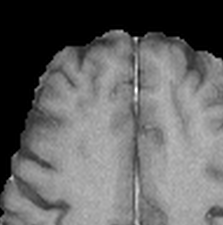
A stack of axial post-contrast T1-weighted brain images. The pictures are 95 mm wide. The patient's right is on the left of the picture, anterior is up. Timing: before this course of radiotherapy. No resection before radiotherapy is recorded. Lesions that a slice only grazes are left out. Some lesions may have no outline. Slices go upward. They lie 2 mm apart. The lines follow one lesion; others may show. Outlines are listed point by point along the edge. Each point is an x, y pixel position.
Slice 1: the lesion has no outline here.
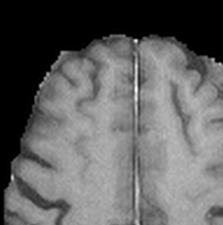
Slice 2: 8 × 6 mm, faint, outline 151,130 161,131 166,139 163,142 150,142 148,134.
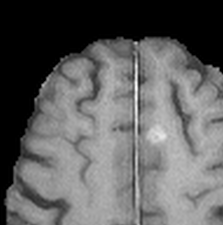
Slice 3: 10 × 10 mm, outline 156,123 163,124 170,131 168,141 162,145 155,145 147,139 147,129.
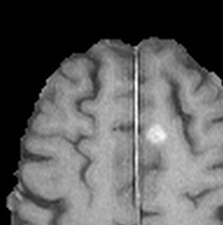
Slice 4: 9 × 8 mm, outline 152,126 163,126 166,132 164,145 156,145 147,137 147,131.
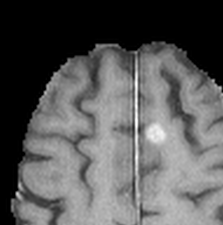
Slice 5: 11 × 9 mm, outline 151,122 161,124 166,132 166,141 162,145 148,141 144,135.
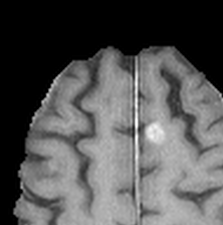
Slice 6: 9 × 7 mm, outline 152,124 156,124 161,129 161,133 165,139 159,144 152,142 147,137 147,129.
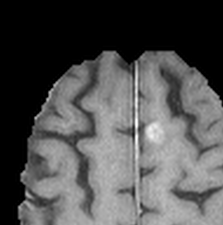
Slice 7: 9 × 8 mm, outline 154,121 163,128 163,135 158,142 150,142 144,133 147,124.
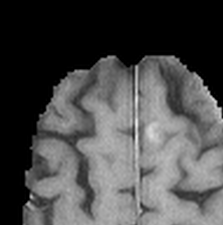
Slice 8: 8 × 6 mm, faint, outline 151,123 157,123 161,129 158,140 152,140 147,135 147,126.
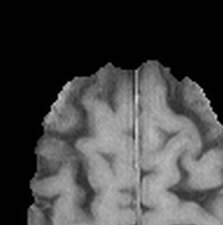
Slice 9: the lesion has no outline here.
- The images show an enhancing metastasis in the left frontal lobe.
- Overall size: 11 × 9 mm axially, 14 mm craniocaudally; volume 0.66 mL.